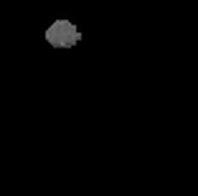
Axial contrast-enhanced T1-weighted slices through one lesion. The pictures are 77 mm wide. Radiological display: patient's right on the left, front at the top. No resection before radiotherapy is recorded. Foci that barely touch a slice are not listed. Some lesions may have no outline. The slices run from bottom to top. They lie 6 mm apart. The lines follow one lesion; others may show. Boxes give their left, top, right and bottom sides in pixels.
Slice 1: the lesion has no outline here.
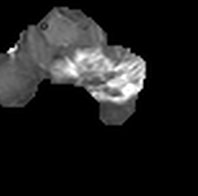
Slice 2: 34 × 21 mm, box left=56, top=48, right=143, bottom=105.
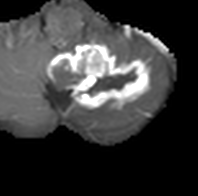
Slice 3: 41 × 27 mm, with a necrotic core, box left=48, top=40, right=151, bottom=110.
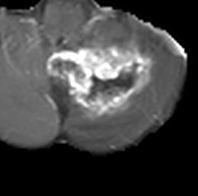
Slice 4: 42 × 31 mm, box left=48, top=39, right=154, bottom=120.
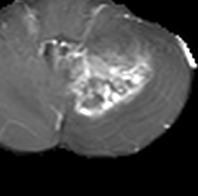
Slice 5: 38 × 33 mm, box left=58, top=43, right=154, bottom=120.
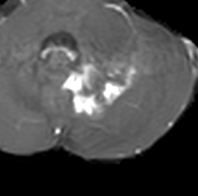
Slice 6: 35 × 24 mm, box left=61, top=54, right=148, bottom=120.
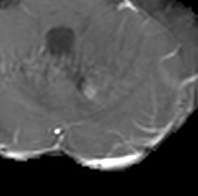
Slice 7: 8 × 7 mm, faint, box left=84, top=82, right=99, bottom=102.
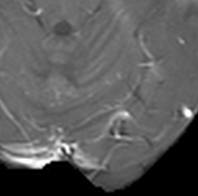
Slice 8: the lesion has no outline here.
{"lesion": "metastasis in the left cerebellar hemisphere", "size": "42 × 31 mm axial, 34 mm high, 19 mL", "necrotic core": "6%"}